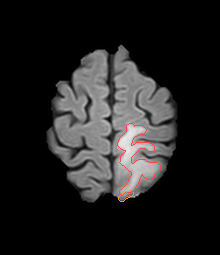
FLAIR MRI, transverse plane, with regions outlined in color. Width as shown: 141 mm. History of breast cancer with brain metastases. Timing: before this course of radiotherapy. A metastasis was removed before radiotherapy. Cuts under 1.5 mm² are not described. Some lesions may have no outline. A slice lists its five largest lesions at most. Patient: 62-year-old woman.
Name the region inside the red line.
FLAIR-bright signal (edema or treatment change), covering 5.2 cm² of this slice.
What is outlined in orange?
Outlined tumor tissue, 10 × 4 mm, lies in the left parieto-occipital region.